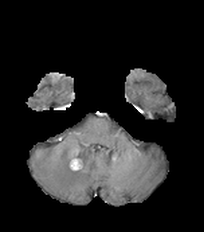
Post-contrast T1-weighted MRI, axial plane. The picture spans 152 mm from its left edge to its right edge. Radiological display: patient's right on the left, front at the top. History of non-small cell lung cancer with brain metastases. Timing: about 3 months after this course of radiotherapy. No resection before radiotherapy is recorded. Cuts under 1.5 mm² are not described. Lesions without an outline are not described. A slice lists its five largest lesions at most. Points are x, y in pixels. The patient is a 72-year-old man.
- An enhancing metastasis, 13 × 11 mm, lies in the right cerebellar hemisphere. In the picture: (75, 164).